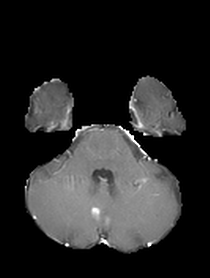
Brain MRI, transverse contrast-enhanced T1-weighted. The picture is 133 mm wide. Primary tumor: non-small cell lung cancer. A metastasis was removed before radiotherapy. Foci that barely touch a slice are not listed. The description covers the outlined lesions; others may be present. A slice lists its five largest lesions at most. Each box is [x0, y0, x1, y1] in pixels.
{"lesion 1": "enhancing lesion in the right medial cerebellum, 9 × 6 mm; box [91, 206, 101, 219]", "lesion 2": "poorly enhancing lesion in the cerebellum near the midline, 5 × 4 mm; box [105, 216, 110, 224]"}